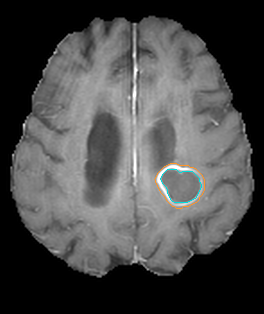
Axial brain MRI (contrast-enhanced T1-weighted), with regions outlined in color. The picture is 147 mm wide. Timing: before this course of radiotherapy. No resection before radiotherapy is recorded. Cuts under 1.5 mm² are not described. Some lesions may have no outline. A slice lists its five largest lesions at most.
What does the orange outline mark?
There is a centrally necrotic metastasis in the left frontoparietal region, measuring 28 × 24 mm. A rim of enhancement surrounds a non-enhancing core.
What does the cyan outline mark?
The necrotic core, 23 × 19 mm.